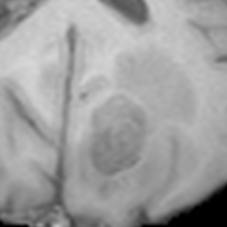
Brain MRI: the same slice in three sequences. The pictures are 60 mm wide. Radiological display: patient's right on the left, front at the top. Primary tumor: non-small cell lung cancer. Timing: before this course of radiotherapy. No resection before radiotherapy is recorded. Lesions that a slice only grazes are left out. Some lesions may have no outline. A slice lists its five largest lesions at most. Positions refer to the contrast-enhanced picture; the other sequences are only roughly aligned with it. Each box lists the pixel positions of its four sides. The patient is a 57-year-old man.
Unenhanced T1-weighted image.
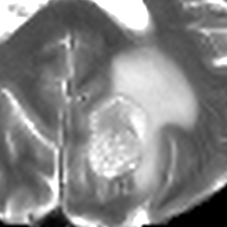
T2-weighted image.
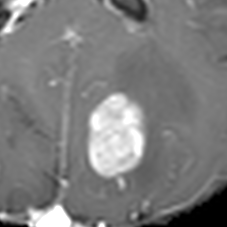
T1-weighted post-gadolinium image.
{"lesion 1": "enhancing mass in the left parieto-occipital region, 26 × 17 mm, edema 40 × 24 mm; box left=85, top=92, right=146, bottom=191"}